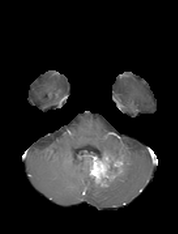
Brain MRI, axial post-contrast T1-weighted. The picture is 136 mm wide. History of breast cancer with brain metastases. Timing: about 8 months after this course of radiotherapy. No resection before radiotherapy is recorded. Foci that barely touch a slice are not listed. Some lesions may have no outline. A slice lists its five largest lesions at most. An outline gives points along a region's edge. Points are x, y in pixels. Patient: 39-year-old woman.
- A metastasis, 31 × 26 mm, lies in the left cerebellar hemisphere. Position: outline 103,152 120,153 127,160 127,169 107,187 96,184 95,180 89,175 89,167 93,157 99,158 103,155.